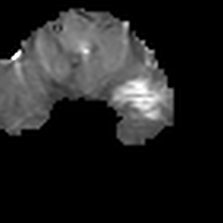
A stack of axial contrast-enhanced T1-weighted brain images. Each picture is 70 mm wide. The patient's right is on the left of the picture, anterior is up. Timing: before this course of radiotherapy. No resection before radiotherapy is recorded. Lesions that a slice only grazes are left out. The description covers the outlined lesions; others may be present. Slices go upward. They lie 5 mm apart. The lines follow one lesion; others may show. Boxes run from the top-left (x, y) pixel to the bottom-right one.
Slice 1: 17 × 10 mm, box (110, 78) to (161, 120).
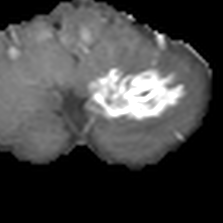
Slice 2: 30 × 18 mm, box (88, 69) to (183, 120).
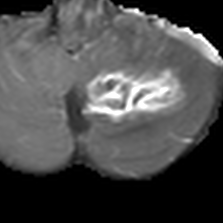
Slice 3: 33 × 20 mm, with a necrotic core, box (85, 65) to (187, 123).
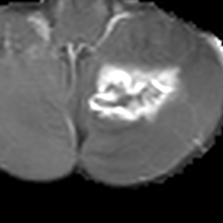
Slice 4: 31 × 24 mm, with a necrotic core, box (88, 62) to (180, 123).
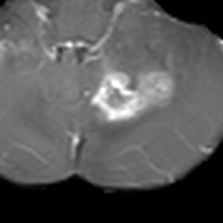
Slice 5: 27 × 17 mm, with a necrotic core, box (92, 72) to (174, 125).
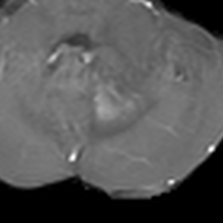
Slice 6: 12 × 10 mm, faint, box (95, 88) to (132, 120).
Findings: The images show an enhancing mass in the left cerebellar hemisphere. Overall size: 33 × 20 mm axially, 27 mm craniocaudally; volume 8.3 mL. The non-enhancing core makes up 9% of its volume.